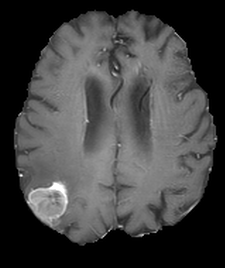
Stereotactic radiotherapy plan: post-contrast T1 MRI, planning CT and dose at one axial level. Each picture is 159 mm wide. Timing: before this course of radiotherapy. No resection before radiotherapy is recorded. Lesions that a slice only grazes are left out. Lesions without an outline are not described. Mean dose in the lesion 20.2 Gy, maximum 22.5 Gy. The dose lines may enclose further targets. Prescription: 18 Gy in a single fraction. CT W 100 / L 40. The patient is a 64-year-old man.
There is an enhancing lesion in the right parieto-occipital region, measuring 33 × 30 mm. It is partly non-enhancing, probably from necrosis.
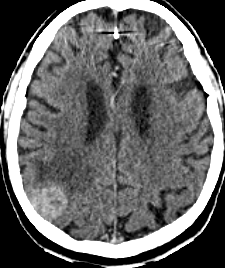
Planning CT at the same level.
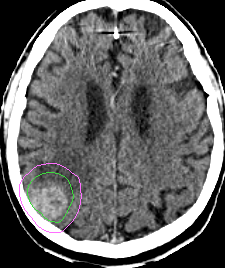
CT with isodose lines: the green line is the prescription dose and the magenta line half of it.
Findings: On this slice part of the lesion lies inside the prescription line. The prescription dose covers 86% of the lesion's volume. The half-dose line encloses 50 × 44 mm on this slice.